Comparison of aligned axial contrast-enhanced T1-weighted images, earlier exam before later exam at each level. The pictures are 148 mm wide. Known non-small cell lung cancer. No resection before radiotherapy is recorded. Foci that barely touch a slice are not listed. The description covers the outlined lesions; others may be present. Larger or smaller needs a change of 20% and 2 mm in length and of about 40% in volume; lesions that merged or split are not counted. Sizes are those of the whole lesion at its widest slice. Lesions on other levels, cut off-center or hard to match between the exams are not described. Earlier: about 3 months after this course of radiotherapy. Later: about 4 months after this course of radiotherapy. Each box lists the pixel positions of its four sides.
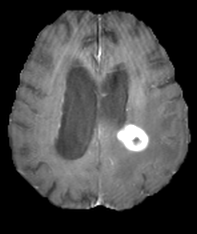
Level 1, earlier: lesion in the left frontoparietal region, 28 mm, box left=115, top=122, right=151, bottom=153.
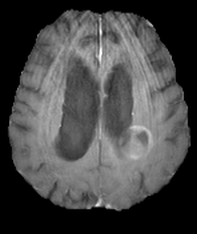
Level 1, later: the lesion in the left frontoparietal region is larger: 37 mm, previously 28 mm (volume 8.7 to 18 mL), box left=119, top=125, right=153, bottom=160.
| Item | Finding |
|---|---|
| Outlined metastases | 1 earlier, 1 later |
| Their volume | 8.7 to 18 mL |
| Changes | one larger |